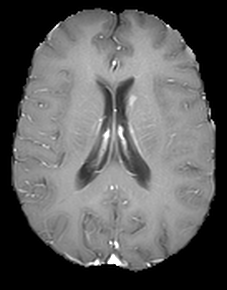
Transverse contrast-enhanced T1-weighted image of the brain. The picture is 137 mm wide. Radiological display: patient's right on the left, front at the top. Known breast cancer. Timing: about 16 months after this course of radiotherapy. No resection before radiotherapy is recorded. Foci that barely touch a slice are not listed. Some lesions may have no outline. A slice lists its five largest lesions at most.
There is an enhancing metastasis in the left cerebral hemisphere, measuring 7 × 5 mm.